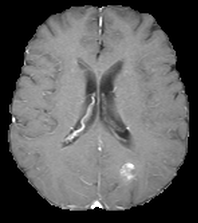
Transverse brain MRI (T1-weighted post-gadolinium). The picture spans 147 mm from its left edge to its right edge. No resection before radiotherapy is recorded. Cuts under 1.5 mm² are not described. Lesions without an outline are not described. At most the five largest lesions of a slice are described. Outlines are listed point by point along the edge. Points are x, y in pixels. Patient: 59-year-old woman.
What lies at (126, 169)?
There is a metastasis in the left parietal lobe, measuring 14 × 13 mm.
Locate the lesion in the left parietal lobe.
Outline 127,162 131,162 136,166 132,171 132,172 134,174 134,178 131,180 127,180 119,174 119,170 121,166.
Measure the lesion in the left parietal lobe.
About 14 × 13 mm.